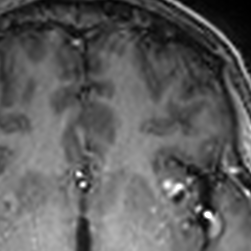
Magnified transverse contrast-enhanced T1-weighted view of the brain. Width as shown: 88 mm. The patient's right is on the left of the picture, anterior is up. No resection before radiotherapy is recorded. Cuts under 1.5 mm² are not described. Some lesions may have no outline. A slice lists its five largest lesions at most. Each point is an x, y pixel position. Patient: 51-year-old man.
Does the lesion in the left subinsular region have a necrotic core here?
No necrotic core is outlined in it.
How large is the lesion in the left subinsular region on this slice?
About 10 × 7 mm.